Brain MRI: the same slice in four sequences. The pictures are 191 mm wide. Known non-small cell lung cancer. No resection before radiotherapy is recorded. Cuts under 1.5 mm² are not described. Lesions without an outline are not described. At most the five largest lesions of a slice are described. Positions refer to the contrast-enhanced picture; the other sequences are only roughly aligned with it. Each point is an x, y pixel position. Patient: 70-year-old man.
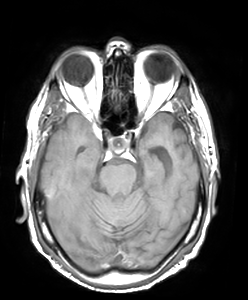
Unenhanced T1-weighted image.
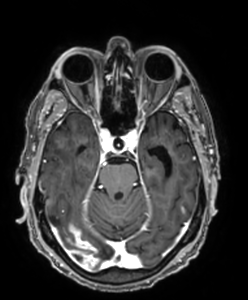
Post-contrast T1-weighted image.
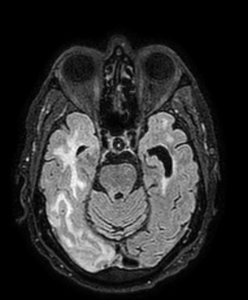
T2 FLAIR image.
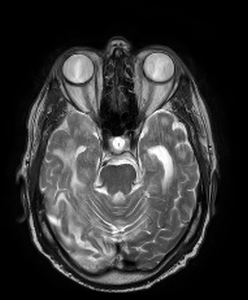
T2-weighted image.
- Two lesions are outlined on this slice.
- An enhancing metastasis in the right cerebral hemisphere measures 39 × 20 mm. It is partly non-enhancing, probably from necrosis. Edema of 28 × 17 mm is outlined next to it on this slice. Position: (84, 252).
- There is an enhancing nodule in the left temporal lobe, measuring 9 × 6 mm. No surrounding edema is seen on this slice. Position: (183, 210).